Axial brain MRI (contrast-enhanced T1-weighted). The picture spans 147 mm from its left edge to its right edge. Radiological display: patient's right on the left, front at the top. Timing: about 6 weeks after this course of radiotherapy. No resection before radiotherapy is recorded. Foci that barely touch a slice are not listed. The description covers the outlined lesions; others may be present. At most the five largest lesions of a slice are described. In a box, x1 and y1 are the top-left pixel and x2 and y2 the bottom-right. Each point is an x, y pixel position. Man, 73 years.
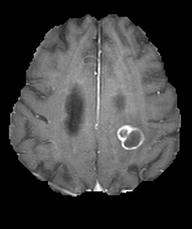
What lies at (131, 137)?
A ring-enhancing lesion, 23 × 20 mm, lies in the left frontoparietal region. It is partly non-enhancing, probably from necrosis.
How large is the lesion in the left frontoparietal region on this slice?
About 23 × 20 mm.
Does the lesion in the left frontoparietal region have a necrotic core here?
Yes, a necrotic core is outlined in it.